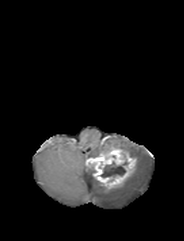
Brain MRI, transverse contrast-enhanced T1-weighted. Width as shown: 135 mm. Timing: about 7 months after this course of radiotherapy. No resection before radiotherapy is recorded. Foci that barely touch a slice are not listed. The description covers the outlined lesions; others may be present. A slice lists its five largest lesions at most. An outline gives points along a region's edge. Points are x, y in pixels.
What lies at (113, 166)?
In the left cerebellar hemisphere there is an enhancing metastasis, 39 × 34 mm. It has a non-enhancing center.
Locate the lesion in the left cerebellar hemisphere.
Outline 106,144 119,146 137,158 134,174 123,187 110,190 92,176 94,170 87,170 85,166 85,160 98,156.